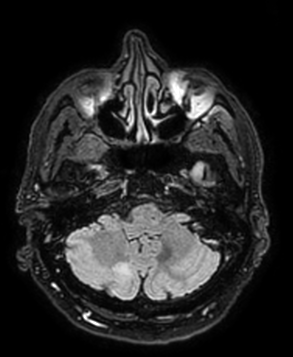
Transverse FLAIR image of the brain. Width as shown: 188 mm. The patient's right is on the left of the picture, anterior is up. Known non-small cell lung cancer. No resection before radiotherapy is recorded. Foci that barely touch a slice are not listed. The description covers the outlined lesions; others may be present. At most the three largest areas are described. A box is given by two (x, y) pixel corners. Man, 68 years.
Bright signal of 14 × 8 mm, edema or treatment change, borders a 12 × 8 mm lesion in the right cerebellar hemisphere. Extent of the bright signal: box (115, 262)-(133, 278).